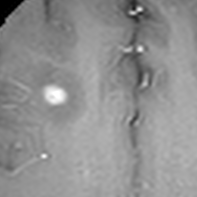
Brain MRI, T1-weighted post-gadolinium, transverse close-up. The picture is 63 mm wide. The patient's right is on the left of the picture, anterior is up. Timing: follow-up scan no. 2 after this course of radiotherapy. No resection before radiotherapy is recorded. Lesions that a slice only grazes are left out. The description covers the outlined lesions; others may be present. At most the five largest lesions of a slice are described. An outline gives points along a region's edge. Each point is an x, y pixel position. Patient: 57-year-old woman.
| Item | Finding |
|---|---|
| Lesion 1 | enhancing lesion in the right frontal lobe, 10 × 8 mm; outline 47,83 57,83 67,90 66,105 53,108 43,101 42,89 |